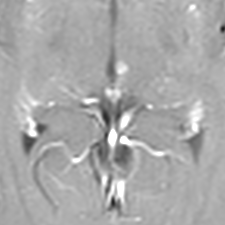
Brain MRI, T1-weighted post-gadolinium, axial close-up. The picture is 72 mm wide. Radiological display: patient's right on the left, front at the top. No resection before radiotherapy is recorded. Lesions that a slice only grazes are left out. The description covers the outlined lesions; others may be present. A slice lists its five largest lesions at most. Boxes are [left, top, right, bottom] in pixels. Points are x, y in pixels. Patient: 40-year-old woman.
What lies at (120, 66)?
Near the midline there is an enhancing metastasis, 5 mm.
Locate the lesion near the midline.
Box [114, 61, 127, 74].